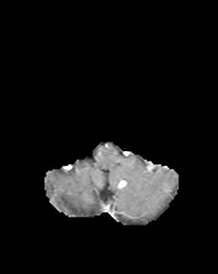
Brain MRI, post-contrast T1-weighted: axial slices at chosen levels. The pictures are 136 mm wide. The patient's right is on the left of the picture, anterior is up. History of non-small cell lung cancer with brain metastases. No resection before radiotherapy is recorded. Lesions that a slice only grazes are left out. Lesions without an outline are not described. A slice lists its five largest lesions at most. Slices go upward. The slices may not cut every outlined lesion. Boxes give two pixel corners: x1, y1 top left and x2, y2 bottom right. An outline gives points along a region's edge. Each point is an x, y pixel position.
Slice 1: Enhancing metastasis in the left medial cerebellum, 8 × 6 mm, (122, 183).
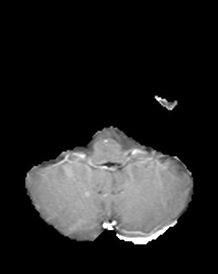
Slice 2: Poorly enhancing lesion in the right cerebellar hemisphere, 5 mm, (87, 194).
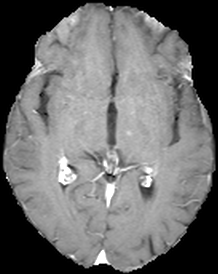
Slice 3: Faint lesion in the left deep gray matter, 4 mm, (129, 133).
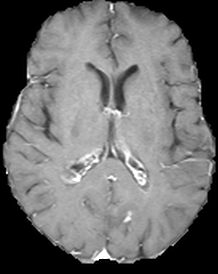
Slice 4: Enhancing metastasis in the left parieto-occipital region, 10 × 6 mm, (129, 214).
The exam shows four outlined metastases, 0.79 mL in all. The largest by volume lies in the left parieto-occipital region and measures 10 × 6 mm. Supratentorial: two; infratentorial: two.